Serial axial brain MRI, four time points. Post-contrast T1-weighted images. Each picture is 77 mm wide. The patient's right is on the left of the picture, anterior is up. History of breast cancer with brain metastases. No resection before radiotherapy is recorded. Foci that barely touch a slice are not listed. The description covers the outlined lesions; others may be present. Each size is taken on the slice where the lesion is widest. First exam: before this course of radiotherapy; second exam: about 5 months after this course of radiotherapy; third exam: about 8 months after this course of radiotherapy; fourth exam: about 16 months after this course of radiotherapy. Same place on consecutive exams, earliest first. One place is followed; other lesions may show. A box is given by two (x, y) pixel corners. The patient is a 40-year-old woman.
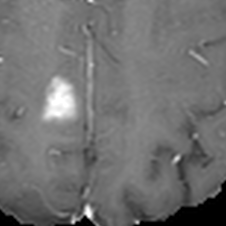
First exam: 19 × 17 mm, 2.6 mL, box (40, 75)-(84, 128).
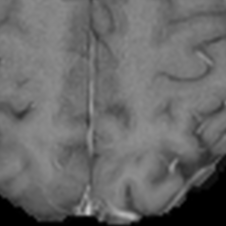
Second exam: no lesion outlined at this place.
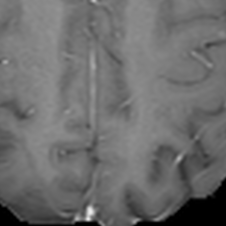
Third exam: no lesion outlined at this place.
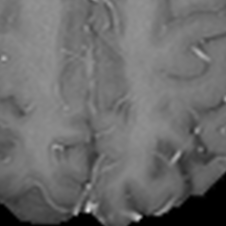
Fourth exam: no lesion outlined at this place.
The images follow a lesion in the right frontoparietal region. On the second exam, it is no longer outlined (previously 19 mm). On the third exam, it still has no outline. On the fourth exam, it still has no outline.